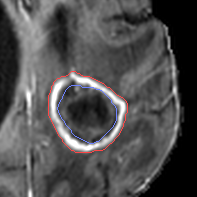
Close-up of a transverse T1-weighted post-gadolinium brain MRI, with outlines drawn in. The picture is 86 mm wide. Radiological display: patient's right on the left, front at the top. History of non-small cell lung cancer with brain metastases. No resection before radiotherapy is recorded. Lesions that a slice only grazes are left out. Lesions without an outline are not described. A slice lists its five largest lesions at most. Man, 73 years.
Red: tumor; blue: necrotic core.
Findings: There is a ring-enhancing lesion in the left frontoparietal region, measuring 37 × 33 mm. A rim of enhancement surrounds a non-enhancing core.